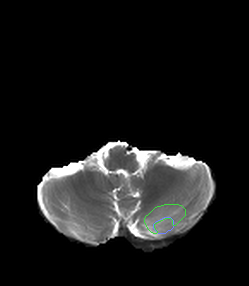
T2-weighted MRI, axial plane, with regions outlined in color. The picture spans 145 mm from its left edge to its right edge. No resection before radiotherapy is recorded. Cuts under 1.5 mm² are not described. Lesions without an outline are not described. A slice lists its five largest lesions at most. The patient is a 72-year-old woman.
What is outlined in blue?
A metastasis in the left cerebellar hemisphere measures 12 × 8 mm.
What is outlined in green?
Edema, covering 2.0 cm² of this slice.